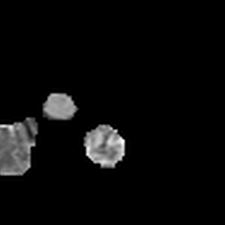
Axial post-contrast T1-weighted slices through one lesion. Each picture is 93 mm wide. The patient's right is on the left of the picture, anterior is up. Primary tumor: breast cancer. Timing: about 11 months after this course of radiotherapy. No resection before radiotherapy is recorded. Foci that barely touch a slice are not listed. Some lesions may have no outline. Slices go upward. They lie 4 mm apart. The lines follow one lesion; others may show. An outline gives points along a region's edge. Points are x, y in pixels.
Slice 1: 18 × 17 mm, outline 101,127 112,127 125,140 125,155 112,168 101,168 86,155 89,132.
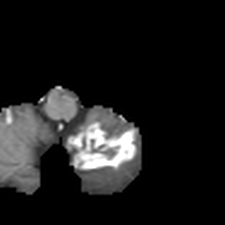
Slice 2: 31 × 22 mm, outline 92,120 102,122 114,137 135,128 137,155 121,167 106,171 81,171 73,167 64,143 80,126.
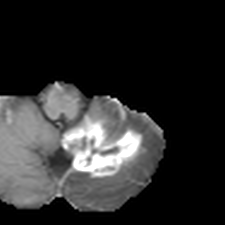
Slice 3: 36 × 25 mm, outline 87,114 105,125 108,140 135,127 147,139 147,151 112,177 78,173 61,148 61,135.
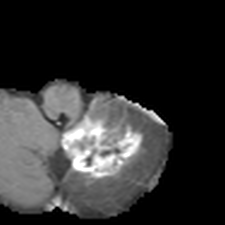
Slice 4: 34 × 25 mm, outline 85,115 108,128 101,140 105,146 112,143 128,125 134,125 144,137 141,154 114,178 94,178 74,170 62,146 62,135.
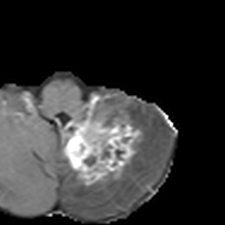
Slice 5: 36 × 32 mm, outline 101,99 124,110 144,140 120,180 108,177 87,185 64,149 77,122.
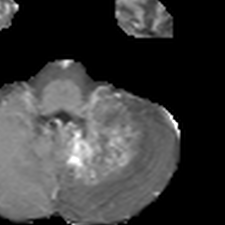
Slice 6: 32 × 26 mm, outline 91,118 105,125 130,123 138,131 137,155 111,177 87,185 67,163 67,142 77,130 85,136.
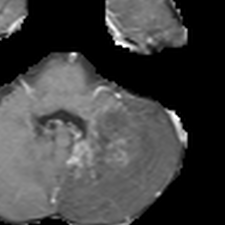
Slice 7: 29 × 24 mm, faint, outline 93,123 127,137 133,147 127,168 99,183 85,183 69,172 67,161.
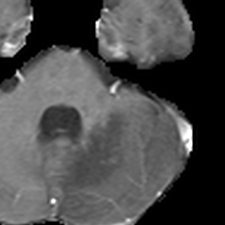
Slice 8: the lesion has no outline here.
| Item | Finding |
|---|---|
| Lesion | enhancing metastasis in the left cerebellar hemisphere |
| Size | 36 × 32 mm axial, 27 mm high, 14 mL |